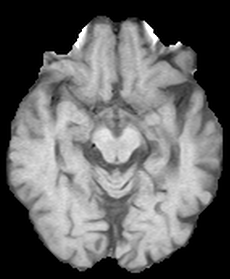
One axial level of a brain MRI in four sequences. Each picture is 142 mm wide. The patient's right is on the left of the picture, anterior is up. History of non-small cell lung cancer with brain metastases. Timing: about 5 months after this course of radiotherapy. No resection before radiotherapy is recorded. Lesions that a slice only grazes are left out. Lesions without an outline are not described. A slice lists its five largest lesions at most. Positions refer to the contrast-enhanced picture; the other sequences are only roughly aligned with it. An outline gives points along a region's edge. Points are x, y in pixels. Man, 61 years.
Unenhanced T1-weighted image.
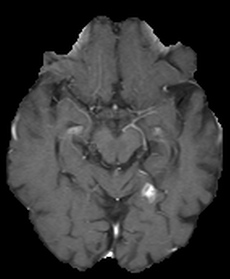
Contrast-enhanced T1-weighted image.
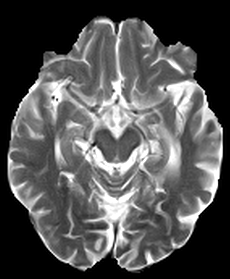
T2-weighted image.
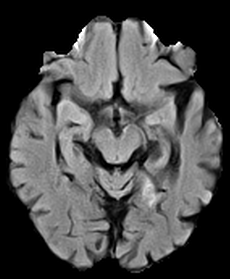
FLAIR image.
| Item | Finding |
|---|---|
| Lesion 1 | metastasis in the left temporo-occipital region, 14 × 12 mm, edema 10 × 6 mm beside it; outline 146,182 153,184 157,190 157,197 151,204 139,197 139,190 |